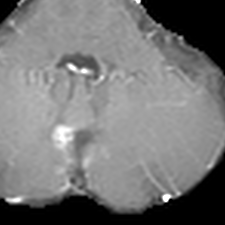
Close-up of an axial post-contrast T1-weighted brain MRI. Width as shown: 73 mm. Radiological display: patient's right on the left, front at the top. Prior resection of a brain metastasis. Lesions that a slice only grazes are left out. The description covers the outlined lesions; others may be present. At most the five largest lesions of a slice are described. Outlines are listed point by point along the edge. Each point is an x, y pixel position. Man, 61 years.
- An enhancing metastasis in the right medial cerebellum measures 10 × 8 mm. Position: outline 59,122 76,127 73,142 64,150 55,149 51,138.
- A lesion in the left medial cerebellum measures 9 × 6 mm in two parts. Its enhancement is faint at this level. Location in the picture: parts at outline 92,147 95,161 87,169 84,154 and outline 101,147 106,147 109,150 109,158 105,159 102,157 100,154.